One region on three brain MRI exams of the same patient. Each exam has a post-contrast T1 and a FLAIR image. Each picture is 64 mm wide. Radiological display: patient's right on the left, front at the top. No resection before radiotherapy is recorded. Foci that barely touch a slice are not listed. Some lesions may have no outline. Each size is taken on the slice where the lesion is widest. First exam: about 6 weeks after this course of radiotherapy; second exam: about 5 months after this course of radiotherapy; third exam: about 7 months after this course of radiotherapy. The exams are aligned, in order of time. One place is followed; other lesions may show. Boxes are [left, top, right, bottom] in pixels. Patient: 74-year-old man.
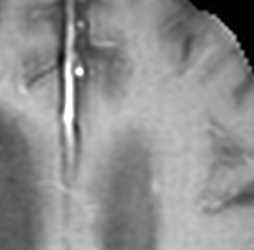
First exam: no lesion outlined at this place.
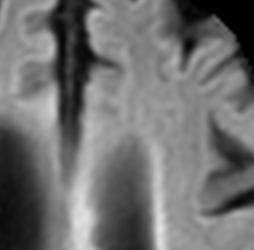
First exam, FLAIR image.
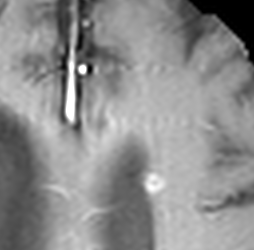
Second exam: 6 × 6 mm, 0.14 mL, box [143, 173, 165, 193].
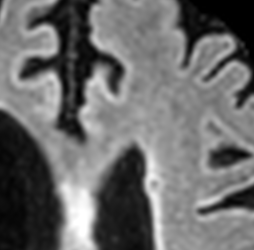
Second exam, FLAIR image.
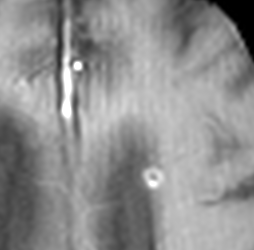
Third exam: 6 × 6 mm, 0.16 mL, box [143, 165, 165, 188].
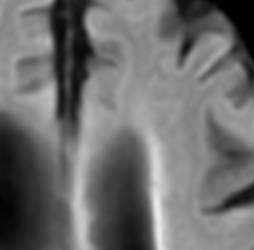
Third exam, FLAIR: edema 9 × 3 mm at this level, 0.39 mL in all.
Findings: Target: a lesion in the left frontal lobe. On the second exam, it was not there before and measures 6 mm. On the third exam, it measures about the same, 6 mm.
Impression: New lesion in the left frontal lobe.